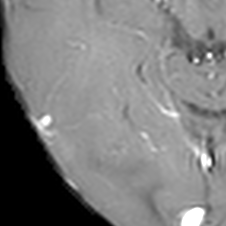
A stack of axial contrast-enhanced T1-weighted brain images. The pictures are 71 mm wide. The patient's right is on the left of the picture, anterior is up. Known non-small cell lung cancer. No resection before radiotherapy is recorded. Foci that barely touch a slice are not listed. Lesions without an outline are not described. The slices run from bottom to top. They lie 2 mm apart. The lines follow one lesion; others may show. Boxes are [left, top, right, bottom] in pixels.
Slice 1: the lesion has no outline here.
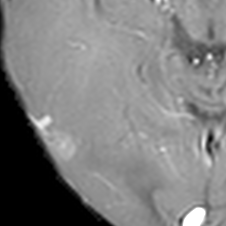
Slice 2: 10 × 8 mm, faint, box [53, 132, 79, 161].
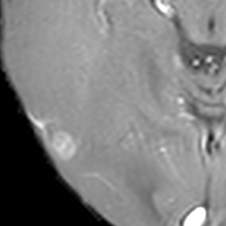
Slice 3: 11 × 9 mm, box [49, 132, 79, 161].
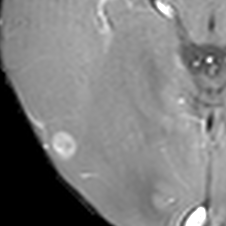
Slice 4: 12 × 9 mm, box [51, 132, 79, 164].
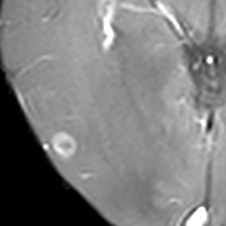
Slice 5: 9 × 8 mm, box [51, 132, 78, 158].
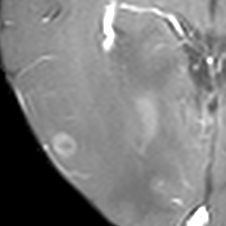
Slice 6: 9 × 9 mm, faint, box [53, 132, 75, 158].
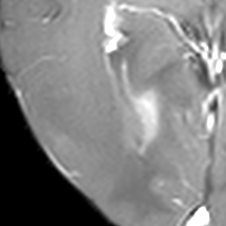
Slice 7: the lesion has no outline here.
- The images show an enhancing lesion in the right temporo-occipital region.
- It measures 12 × 9 mm in the axial plane and 11 mm in total height, with a volume of 0.63 mL.